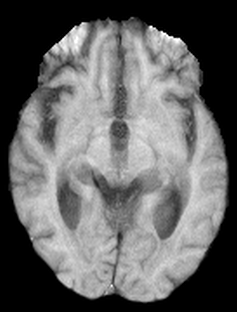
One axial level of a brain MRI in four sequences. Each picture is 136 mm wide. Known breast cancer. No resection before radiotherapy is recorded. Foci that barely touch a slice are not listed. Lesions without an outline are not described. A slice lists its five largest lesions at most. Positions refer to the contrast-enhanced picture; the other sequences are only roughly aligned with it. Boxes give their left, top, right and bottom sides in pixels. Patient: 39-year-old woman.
Pre-contrast T1-weighted image.
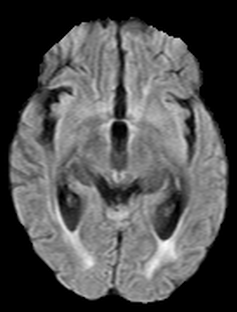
T2 FLAIR image.
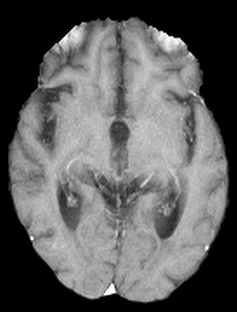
Contrast-enhanced T1-weighted image.
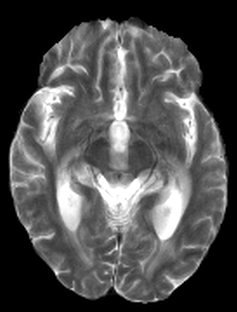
T2-weighted image.
A metastatic lesion, 8 × 5 mm, lies at the surface of the left frontal lobe. There is no edema around it at this level. Location in the picture: box left=163, top=39, right=172, bottom=53.